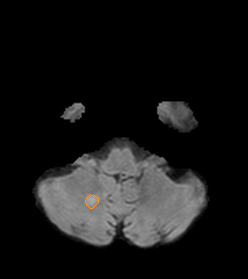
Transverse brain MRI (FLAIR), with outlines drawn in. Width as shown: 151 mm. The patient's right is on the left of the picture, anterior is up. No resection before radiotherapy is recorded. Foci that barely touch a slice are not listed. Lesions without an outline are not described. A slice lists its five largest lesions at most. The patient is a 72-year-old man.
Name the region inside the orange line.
Edema, covering 0.4 cm² of this slice.